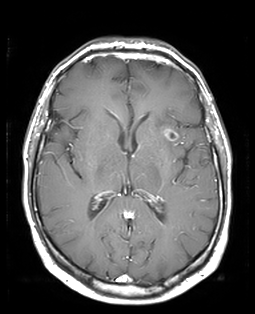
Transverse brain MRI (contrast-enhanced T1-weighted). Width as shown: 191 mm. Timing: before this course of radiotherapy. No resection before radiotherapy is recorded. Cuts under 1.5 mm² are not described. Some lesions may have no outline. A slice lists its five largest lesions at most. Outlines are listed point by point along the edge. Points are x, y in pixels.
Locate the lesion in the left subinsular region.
Outline 162,126 170,126 179,134 179,138 176,141 168,141 161,134 161,127.
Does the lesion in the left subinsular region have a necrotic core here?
Yes, a necrotic core is outlined in it.
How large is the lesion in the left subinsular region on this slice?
About 16 × 10 mm.